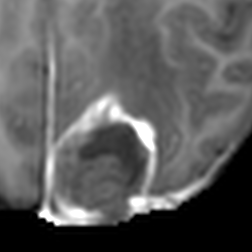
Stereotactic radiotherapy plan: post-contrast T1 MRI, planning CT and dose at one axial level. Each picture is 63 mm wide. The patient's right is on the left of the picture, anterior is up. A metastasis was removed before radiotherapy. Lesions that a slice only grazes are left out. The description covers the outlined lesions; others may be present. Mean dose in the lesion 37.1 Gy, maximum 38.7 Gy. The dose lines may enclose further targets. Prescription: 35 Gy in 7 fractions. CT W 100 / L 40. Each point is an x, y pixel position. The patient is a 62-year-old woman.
Enhancing tissue at the site of surgery, 37 × 28 mm, lies in the left parieto-occipital region. Its center does not enhance. Location in the picture: (107, 161).
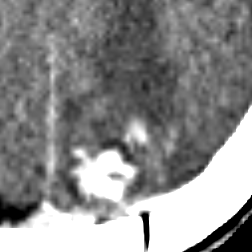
Planning CT at the same level.
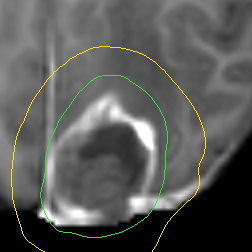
MRI with isodose lines: the green line is the prescription dose and the yellow line half of it.
The prescription line encloses all or nearly all of the lesion on this slice. The prescription dose covers 96% of the lesion's volume.